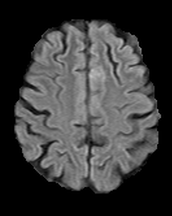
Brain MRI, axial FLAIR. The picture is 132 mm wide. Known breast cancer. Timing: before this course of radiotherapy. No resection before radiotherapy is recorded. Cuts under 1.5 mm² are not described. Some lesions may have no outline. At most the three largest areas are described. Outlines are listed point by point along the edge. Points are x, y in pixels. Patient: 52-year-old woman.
A lesion of 8 × 7 mm in the left frontal lobe has surrounding bright signal, in keeping with edema, over 13 × 12 mm. Extent of the bright signal: outline (96, 67) (102, 67) (105, 72) (105, 79) (101, 82) (91, 79) (89, 76) (91, 70), with a gap at outline (96, 69) (100, 69) (102, 71) (102, 79) (98, 79) (95, 76).